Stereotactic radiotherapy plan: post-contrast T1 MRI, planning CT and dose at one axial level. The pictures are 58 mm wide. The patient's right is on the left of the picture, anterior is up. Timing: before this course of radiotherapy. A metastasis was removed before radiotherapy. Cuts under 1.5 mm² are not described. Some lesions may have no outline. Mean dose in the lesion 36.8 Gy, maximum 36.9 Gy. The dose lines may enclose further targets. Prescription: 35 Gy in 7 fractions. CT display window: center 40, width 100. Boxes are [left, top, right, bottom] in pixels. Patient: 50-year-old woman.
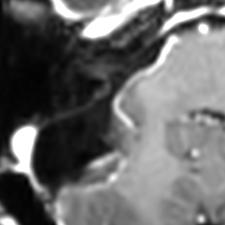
Enhancing tissue at the operated site, 8 × 4 mm, lies at the surface of the right cerebellar hemisphere. Position: box [88, 153, 117, 173].
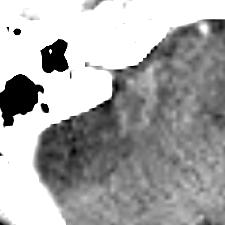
Planning CT at the same level.
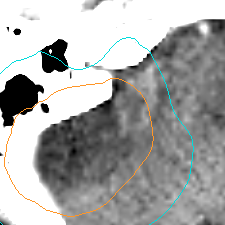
CT with isodose lines: the orange line is the prescription dose and the cyan line half of it.
{"prescription line": "encloses all or nearly all of the lesion on this slice", "covered by the prescription dose": "100% of the volume", "other targets": "over the right cerebellar hemisphere"}